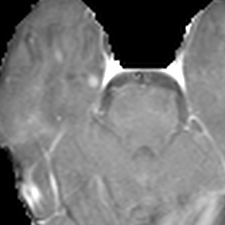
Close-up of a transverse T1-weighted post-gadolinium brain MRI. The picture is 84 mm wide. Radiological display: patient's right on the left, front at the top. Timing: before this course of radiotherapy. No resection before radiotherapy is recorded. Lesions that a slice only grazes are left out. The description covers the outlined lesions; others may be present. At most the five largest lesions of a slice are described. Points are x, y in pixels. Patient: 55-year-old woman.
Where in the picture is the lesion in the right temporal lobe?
(92, 80).
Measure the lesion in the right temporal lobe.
About 5 × 4 mm.
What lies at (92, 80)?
In the right temporal lobe there is an enhancing metastasis, 5 × 4 mm.